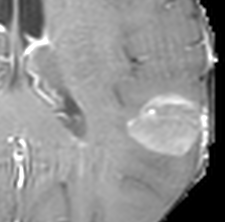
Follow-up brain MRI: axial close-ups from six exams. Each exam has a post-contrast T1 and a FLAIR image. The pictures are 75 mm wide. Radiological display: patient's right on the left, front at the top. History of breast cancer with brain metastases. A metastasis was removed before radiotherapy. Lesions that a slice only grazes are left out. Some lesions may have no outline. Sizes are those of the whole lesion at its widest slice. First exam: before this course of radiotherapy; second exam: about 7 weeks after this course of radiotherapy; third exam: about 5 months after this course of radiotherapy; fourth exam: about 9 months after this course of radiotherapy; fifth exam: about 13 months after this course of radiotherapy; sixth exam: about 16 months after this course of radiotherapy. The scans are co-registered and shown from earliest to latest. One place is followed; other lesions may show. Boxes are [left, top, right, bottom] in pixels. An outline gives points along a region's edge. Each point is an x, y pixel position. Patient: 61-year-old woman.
First exam: 19 × 10 mm, 1.1 mL, box [137, 92, 194, 116].
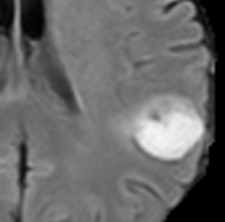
First exam, FLAIR image.
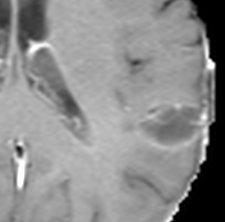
Second exam: 18 × 8 mm, 0.78 mL, faint, box [146, 101, 178, 121].
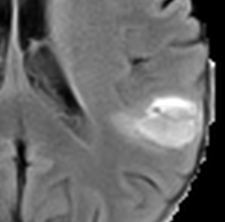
Second exam, FLAIR: edema 30 × 15 mm at this level, 1.7 mL in all.
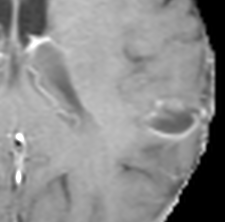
Third exam: 20 × 16 mm, 1.3 mL in two parts, faint, outline 153,98 175,98 178,104 175,107 158,107 150,120 152,126 171,134 178,134 190,123 194,114 199,113 200,124 197,130 187,140 162,140 147,134 140,124 140,117 148,102.
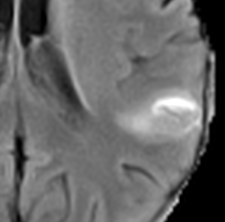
Third exam, FLAIR: edema 16 × 10 mm at this level, 1.5 mL in all.
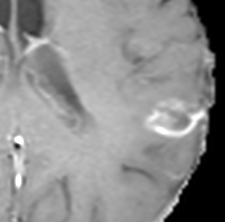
Fourth exam: 21 × 17 mm, 1.9 mL, box [146, 101, 200, 140].
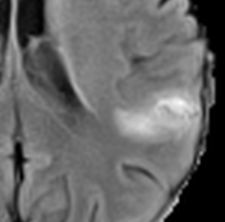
Fourth exam, FLAIR: edema 28 × 14 mm at this level, 2.1 mL in all.
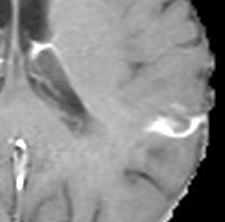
Fifth exam: 21 × 12 mm, 1.6 mL, box [144, 101, 203, 137].
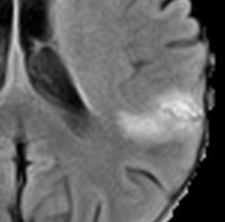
Fifth exam, FLAIR: edema 28 × 15 mm at this level, 1.8 mL in all.
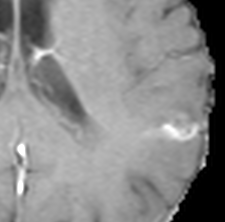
Sixth exam: 21 × 12 mm, 1.4 mL, box [164, 113, 199, 140].
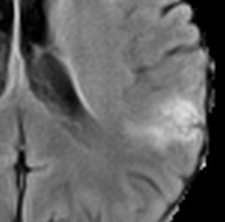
Sixth exam, FLAIR: edema 25 × 12 mm at this level, 1.2 mL in all.
Enhancing tissue at the operated site in the left temporoparietal region is followed. On the second exam, it measures 18 mm against 19 mm before (volume 1.1 to 0.78 mL). On the third exam, it has a volume of 1.3 mL, previously 0.78 mL. On the fourth exam, it has a volume of 1.9 mL, previously 1.3 mL. On the fifth exam, it measures 21 mm against 21 mm before (volume 1.9 to 1.6 mL). On the sixth exam, it is about the same size (21 and 21 mm).